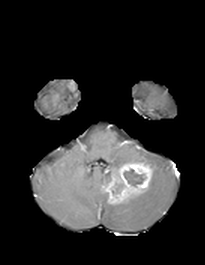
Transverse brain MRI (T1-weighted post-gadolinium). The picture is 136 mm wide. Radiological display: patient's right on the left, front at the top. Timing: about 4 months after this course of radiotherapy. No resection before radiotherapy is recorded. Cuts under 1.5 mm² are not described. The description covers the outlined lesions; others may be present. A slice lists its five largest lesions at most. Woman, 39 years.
Findings: In the left cerebellar hemisphere there is an enhancing metastasis, 39 × 27 mm. It is partly non-enhancing, probably from necrosis.
Impression: Enhancing lesion in the left cerebellar hemisphere.